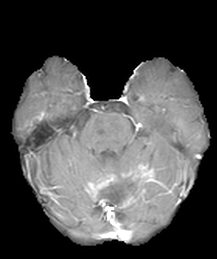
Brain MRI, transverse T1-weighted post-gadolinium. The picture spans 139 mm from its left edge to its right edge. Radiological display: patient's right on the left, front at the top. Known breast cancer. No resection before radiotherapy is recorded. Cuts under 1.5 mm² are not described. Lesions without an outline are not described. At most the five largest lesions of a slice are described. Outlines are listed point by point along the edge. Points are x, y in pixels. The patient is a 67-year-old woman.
- A lesion in the cerebellum on both sides of the midline measures 46 × 24 mm. Its enhancement is faint at this level. Position: outline 139,163 149,163 149,169 155,173 139,187 137,194 127,204 119,206 106,204 98,199 90,200 85,184 93,183 102,175 131,169.